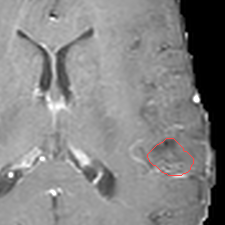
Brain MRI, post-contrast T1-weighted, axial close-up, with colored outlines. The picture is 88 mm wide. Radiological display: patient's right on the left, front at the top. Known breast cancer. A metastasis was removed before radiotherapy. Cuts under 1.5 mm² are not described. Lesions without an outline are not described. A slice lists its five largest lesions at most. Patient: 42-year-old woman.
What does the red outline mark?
There is outlined tissue at the operated site in the left parietal lobe, measuring 18 × 14 mm. It barely stands out from the surrounding brain here.